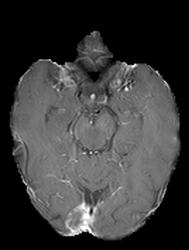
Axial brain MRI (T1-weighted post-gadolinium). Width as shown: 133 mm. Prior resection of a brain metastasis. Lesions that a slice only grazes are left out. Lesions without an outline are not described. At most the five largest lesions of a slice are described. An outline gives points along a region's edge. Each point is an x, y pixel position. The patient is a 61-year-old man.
{"lesion 1": "enhancing tissue at the operated site near the tentorium on the right, 22 × 18 mm, non-enhancing center; outline 79,204 89,207 88,224 80,231 71,232 64,227 63,220 66,211"}